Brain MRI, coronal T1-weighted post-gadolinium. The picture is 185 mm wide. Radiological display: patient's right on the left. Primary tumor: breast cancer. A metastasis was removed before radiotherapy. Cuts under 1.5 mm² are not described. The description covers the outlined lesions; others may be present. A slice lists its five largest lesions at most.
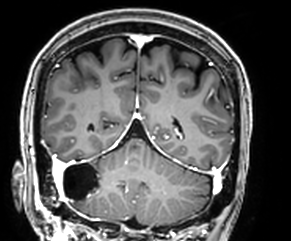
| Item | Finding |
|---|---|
| Lesion 1 | enhancing tissue at the site of surgery over the right cerebellar hemisphere, 11 mm from end to end in two parts |